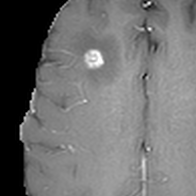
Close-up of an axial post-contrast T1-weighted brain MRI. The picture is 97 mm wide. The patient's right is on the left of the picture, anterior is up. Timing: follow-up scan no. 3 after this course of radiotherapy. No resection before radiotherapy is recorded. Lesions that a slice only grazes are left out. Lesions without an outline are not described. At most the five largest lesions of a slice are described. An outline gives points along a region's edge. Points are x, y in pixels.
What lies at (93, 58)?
In the right frontal lobe there is a metastatic lesion, 12 × 11 mm.
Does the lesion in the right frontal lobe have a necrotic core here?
No necrotic core is outlined in it.
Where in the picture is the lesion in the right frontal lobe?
Outline 90,48 100,50 106,60 106,64 98,70 87,69 84,63 84,54.